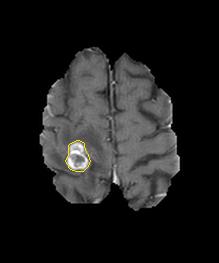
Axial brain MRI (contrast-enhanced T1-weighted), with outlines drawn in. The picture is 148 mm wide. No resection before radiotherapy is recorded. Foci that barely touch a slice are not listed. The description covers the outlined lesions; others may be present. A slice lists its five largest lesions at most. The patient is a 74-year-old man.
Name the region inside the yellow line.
An enhancing metastasis in the right frontoparietal region measures 21 × 16 mm.